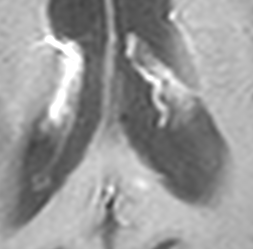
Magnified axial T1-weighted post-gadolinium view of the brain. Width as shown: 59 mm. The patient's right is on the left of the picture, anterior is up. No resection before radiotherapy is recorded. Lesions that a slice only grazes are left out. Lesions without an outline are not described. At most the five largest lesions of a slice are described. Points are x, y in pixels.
{"lesion 1": "poorly enhancing lesion in the left cerebral hemisphere, 5 × 4 mm; (139, 184)"}